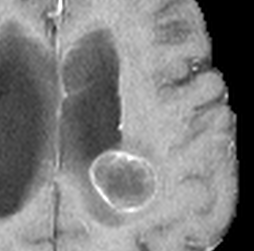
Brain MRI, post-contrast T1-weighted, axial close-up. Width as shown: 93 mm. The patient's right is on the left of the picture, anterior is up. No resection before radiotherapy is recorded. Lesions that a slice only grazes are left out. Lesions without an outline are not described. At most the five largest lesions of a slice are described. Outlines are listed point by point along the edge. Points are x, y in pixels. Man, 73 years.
A metastatic lesion, 27 × 23 mm, lies in the left frontoparietal region. A rim of enhancement surrounds a non-enhancing core. Position: outline 112,148 145,156 156,170 159,189 143,213 119,215 88,181 89,165.